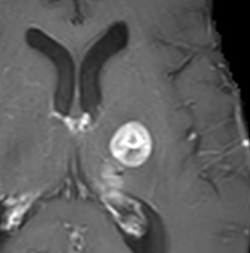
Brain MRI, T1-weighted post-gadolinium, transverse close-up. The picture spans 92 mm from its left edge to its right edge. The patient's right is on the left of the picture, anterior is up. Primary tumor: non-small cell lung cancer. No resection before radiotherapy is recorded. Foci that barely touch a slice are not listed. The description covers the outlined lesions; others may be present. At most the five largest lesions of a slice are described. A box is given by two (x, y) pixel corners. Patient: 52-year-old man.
- There is a metastasis in the left deep gray matter, measuring 19 × 18 mm. A small part of it does not enhance. In the picture: box (107, 121)-(157, 170).